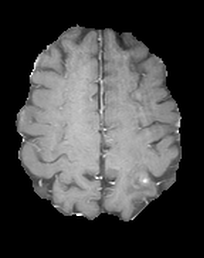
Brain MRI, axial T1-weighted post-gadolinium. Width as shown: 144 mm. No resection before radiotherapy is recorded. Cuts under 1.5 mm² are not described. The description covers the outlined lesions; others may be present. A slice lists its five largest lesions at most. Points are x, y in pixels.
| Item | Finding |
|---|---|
| Lesion 1 | lesion in the left parietal lobe, 13 × 9 mm, faint; (144, 180) |